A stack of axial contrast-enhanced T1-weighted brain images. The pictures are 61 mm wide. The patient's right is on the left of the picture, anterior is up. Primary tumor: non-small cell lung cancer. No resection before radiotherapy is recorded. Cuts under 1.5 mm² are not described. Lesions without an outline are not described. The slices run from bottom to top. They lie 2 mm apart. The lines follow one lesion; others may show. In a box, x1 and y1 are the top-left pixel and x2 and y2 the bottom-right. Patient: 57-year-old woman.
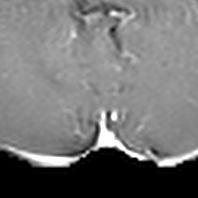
Slice 1: the lesion has no outline here.
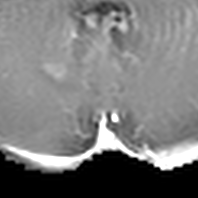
Slice 2: 8 × 5 mm, faint, box x1=41 y1=63 x2=67 y2=80.
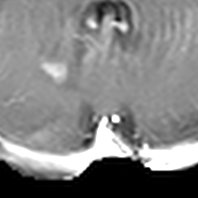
Slice 3: 9 × 7 mm, box x1=41 y1=63 x2=67 y2=83.
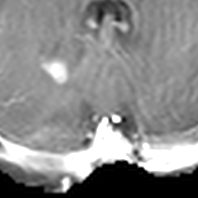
Slice 4: 10 × 7 mm, box x1=41 y1=60 x2=67 y2=86.
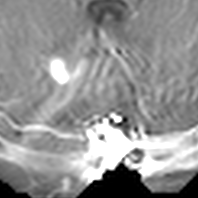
Slice 5: 10 × 7 mm, box x1=47 y1=57 x2=70 y2=86.
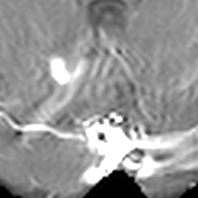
Slice 6: 10 × 7 mm, box x1=47 y1=57 x2=73 y2=86.
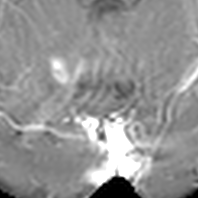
Slice 7: 9 × 6 mm, box x1=50 y1=57 x2=67 y2=83.
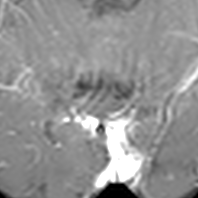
Slice 8: 4 mm, faint, box x1=50 y1=57 x2=60 y2=69.
The images show an enhancing lesion in the right cerebellar hemisphere. Overall size: 10 × 7 mm axially, 13 mm craniocaudally; volume 0.49 mL.